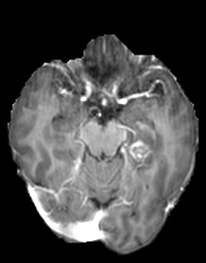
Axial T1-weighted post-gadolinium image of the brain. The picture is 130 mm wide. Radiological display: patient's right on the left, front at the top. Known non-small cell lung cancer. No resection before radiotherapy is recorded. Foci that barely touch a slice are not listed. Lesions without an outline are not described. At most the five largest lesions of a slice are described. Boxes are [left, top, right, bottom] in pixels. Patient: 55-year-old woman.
- In the left cerebral hemisphere there is an enhancing metastasis, 15 × 14 mm. It has a non-enhancing center. In the picture: box [129, 139, 152, 161].